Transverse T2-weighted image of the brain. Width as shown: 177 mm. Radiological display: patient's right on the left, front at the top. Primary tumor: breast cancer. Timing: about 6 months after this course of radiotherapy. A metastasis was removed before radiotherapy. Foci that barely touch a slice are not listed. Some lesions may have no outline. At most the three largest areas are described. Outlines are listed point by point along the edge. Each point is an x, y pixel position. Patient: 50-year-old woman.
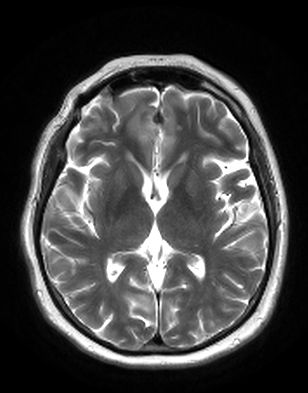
A lesion of 20 × 13 mm in the paramedian frontal region has surrounding bright signal, in keeping with edema, over 22 × 15 mm. Extent of the bright signal: outline (140, 100) (146, 101) (148, 105) (142, 113) (145, 119) (144, 128) (146, 132) (140, 135) (126, 134) (121, 127) (123, 120) (131, 107).